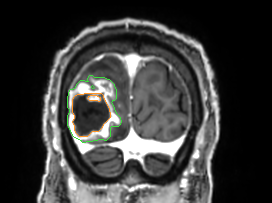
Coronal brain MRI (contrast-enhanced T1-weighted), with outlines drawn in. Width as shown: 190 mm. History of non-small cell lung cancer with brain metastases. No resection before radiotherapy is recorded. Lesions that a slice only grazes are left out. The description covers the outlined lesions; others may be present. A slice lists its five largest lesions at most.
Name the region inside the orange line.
The necrotic core, 33 × 29 mm.
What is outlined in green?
There is an enhancing lesion in the right cerebral hemisphere, measuring 47 × 41 mm. A rim of enhancement surrounds a non-enhancing core.